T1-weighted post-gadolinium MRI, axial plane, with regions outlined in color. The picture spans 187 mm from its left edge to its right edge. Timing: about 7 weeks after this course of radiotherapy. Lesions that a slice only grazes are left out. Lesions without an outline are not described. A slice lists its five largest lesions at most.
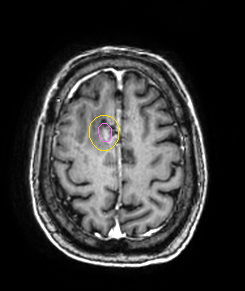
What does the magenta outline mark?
The necrotic core, 14 × 10 mm.
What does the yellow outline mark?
A faint lesion, 27 × 23 mm, lies in the right frontal lobe.